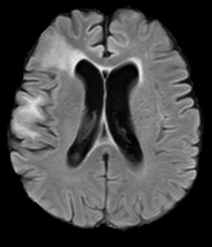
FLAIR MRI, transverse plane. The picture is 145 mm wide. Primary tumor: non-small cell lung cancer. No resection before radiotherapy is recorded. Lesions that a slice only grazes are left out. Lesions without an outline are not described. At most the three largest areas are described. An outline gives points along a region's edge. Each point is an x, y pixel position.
- Bright signal of 24 × 19 mm, edema or treatment change, borders a 36 × 16 mm lesion in the right frontal lobe. Extent of the bright signal: outline 60,41 72,48 77,48 80,50 79,57 66,70 49,66 51,60 58,53 60,48.
- Bright signal of 15 × 13 mm, edema or treatment change, lies around a 12 × 10 mm lesion in the right frontoparietal region. Extent of the bright signal: outline 28,98 30,99 39,98 40,99 40,102 36,104 37,110 40,113 39,117 36,117 33,114 27,113 25,111 29,105 26,102.
- A further patch of bright signal, 19 × 6 mm, borders the same lesion. Extent of the bright signal: outline 15,121 22,126 28,127 37,132 38,136 36,138 31,138 24,133 18,132 14,128.